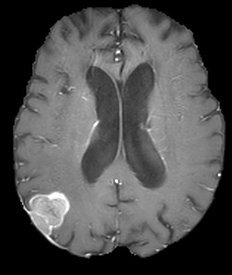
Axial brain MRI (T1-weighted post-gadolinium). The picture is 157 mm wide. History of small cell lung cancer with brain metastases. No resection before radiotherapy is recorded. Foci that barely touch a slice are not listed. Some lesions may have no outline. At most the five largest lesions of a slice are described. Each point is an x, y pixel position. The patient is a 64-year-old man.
An enhancing lesion, 34 × 29 mm, lies in the right parieto-occipital region. Location in the picture: (48, 211).